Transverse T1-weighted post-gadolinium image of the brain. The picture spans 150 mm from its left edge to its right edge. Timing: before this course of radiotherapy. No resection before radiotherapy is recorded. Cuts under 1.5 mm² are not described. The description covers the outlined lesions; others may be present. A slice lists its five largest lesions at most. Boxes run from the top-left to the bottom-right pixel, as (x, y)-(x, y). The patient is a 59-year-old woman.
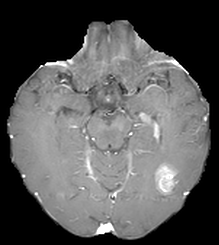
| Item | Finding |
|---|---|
| Lesion 1 | enhancing mass in the left cerebral hemisphere, 23 × 18 mm; box (154, 163)-(179, 196) |